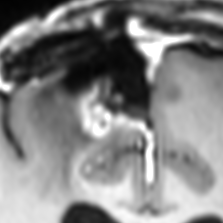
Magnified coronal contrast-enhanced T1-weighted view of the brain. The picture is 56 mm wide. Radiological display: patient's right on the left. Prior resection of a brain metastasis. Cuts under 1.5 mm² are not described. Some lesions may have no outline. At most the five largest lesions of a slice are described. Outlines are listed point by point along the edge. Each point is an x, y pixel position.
- Enhancing tissue at the operated site, 18 × 12 mm, lies over the right frontoparietal region. In the picture: outline (88, 90) (96, 90) (97, 102) (114, 115) (124, 114) (132, 121) (140, 122) (140, 131) (124, 138) (87, 137) (78, 128) (78, 115) (73, 106).